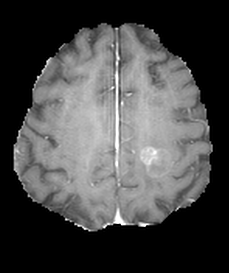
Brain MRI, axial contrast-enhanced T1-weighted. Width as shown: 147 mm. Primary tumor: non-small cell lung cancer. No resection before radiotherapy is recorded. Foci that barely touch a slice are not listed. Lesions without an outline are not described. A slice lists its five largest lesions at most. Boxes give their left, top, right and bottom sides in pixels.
{"lesion 1": "metastatic lesion in the left frontoparietal region, 22 × 18 mm; box left=140, top=146, right=171, bottom=178"}